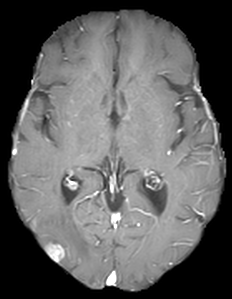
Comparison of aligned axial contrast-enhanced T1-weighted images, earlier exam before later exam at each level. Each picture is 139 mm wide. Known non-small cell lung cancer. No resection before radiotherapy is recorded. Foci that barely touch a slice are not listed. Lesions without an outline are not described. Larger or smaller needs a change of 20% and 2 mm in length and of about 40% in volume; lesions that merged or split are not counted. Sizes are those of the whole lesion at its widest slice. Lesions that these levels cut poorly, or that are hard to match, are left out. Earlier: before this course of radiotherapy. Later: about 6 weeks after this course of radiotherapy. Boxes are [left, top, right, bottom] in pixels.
Level 1, earlier: lesion in the right parieto-occipital region, 17 mm, box [44, 243, 66, 263].
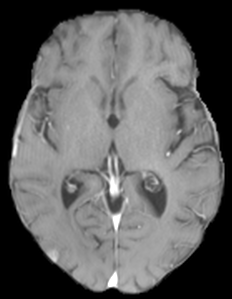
Level 1, later: the lesion in the right parieto-occipital region decreased from 17 to 10 mm, box [47, 249, 60, 263].
- Outlined metastases on the whole exam: one earlier, one now.
- Their volume is 0.32 mL, previously 1.9 mL.
- Among the lesions described: one smaller.